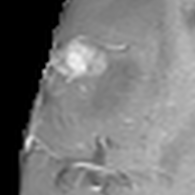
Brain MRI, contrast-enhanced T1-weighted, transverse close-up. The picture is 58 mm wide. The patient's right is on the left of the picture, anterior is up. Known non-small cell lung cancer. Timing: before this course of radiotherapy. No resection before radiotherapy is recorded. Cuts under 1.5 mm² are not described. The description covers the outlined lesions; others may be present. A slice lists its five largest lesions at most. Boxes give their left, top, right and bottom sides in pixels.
Findings: In the right frontal lobe there is an enhancing lesion, 15 × 12 mm. In the picture: box left=56, top=39, right=106, bottom=79.
Impression: Enhancing mass in the right frontal lobe.